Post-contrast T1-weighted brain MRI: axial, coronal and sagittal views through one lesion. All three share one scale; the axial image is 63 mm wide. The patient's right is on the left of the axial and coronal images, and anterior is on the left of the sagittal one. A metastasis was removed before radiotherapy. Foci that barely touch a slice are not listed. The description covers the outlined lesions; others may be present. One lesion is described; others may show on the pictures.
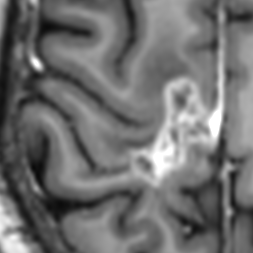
Axial: 32 × 22 mm.
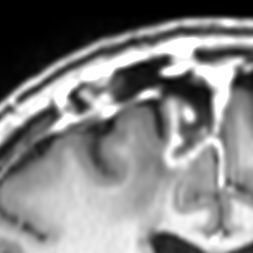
Coronal: 21 × 15 mm.
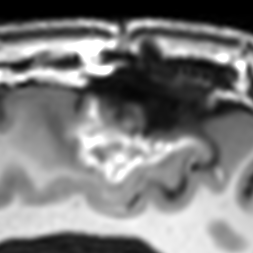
Sagittal: 33 × 21 mm.
The images show enhancing tissue at the operated site over the right frontoparietal region. It extends over 32 mm in the axial plane and 23 mm in height; volume 3.8 mL.